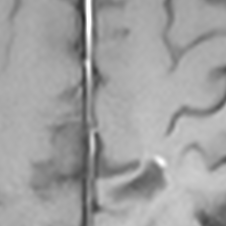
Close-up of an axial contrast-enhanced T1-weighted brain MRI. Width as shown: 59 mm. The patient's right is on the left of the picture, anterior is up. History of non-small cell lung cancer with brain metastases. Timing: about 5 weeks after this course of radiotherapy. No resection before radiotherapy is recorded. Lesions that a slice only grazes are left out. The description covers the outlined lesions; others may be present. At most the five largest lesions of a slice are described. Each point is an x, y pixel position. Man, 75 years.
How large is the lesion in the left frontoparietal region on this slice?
About 4 mm.
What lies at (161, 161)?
An enhancing lesion in the left frontoparietal region measures 4 mm.